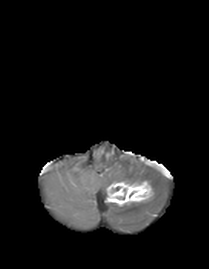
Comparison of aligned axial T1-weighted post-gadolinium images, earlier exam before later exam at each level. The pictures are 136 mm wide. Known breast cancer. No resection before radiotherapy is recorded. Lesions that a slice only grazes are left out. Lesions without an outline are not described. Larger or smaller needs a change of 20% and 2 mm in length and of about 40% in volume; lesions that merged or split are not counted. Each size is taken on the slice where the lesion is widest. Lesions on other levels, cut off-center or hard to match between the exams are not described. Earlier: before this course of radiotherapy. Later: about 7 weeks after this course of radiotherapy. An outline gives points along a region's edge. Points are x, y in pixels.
Level 1, earlier: lesion in the left cerebellar hemisphere, 33 mm, outline (116, 179) (132, 182) (149, 179) (155, 188) (155, 197) (144, 204) (131, 203) (122, 207) (118, 207) (116, 203) (107, 203) (107, 188).
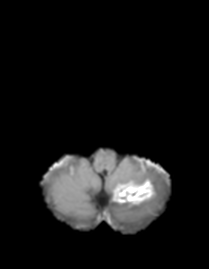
Level 1, later: the lesion in the left cerebellar hemisphere is about the same size (33 and 33 mm), outline (147, 180) (153, 184) (154, 199) (131, 208) (127, 204) (119, 205) (112, 202) (113, 191) (118, 184) (135, 181) (138, 185) (142, 185).
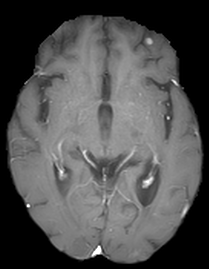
Level 2, earlier: lesion at the surface of the left frontal lobe, 8 mm, outline (148, 36) (154, 40) (155, 44) (153, 46) (146, 46) (144, 44) (144, 38).
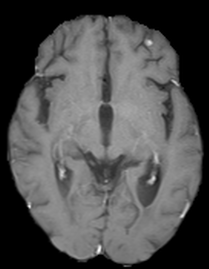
Level 2, later: the lesion at the surface of the left frontal lobe measures 6 mm against 8 mm before (volume 0.14 to 0.16 mL), outline (148, 39) (153, 41) (152, 47) (147, 47) (144, 44) (144, 41).
Findings: Outlined metastases on the whole exam: two earlier, two now. Their total volume went from 8.5 to 8.5 mL. Among the lesions described: one stable.